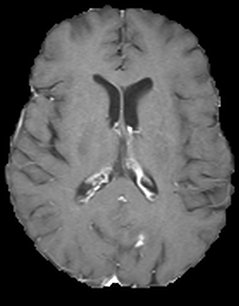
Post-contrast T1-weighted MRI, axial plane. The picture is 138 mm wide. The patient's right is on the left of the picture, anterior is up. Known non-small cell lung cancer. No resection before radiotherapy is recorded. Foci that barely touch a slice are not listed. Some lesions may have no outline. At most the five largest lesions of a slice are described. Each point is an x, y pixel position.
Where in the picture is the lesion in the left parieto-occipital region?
(139, 242).
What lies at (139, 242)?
A metastasis in the left parieto-occipital region measures 10 × 6 mm.